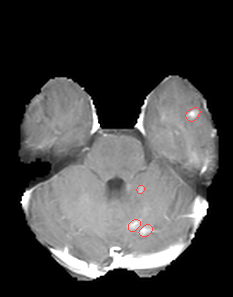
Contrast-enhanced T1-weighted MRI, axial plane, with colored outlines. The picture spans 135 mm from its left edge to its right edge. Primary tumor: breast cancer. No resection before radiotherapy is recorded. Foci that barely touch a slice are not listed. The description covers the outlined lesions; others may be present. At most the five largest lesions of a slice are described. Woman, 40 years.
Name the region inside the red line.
In the left cerebellar hemisphere there is a metastasis, 8 × 5 mm. A poorly enhancing lesion, 5 mm, lies in the left cerebellar hemisphere. An enhancing nodule in the left cerebellar hemisphere measures 8 × 6 mm. A metastasis, 9 × 7 mm, lies in the left temporal lobe.